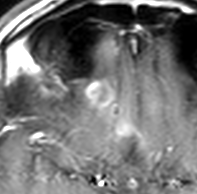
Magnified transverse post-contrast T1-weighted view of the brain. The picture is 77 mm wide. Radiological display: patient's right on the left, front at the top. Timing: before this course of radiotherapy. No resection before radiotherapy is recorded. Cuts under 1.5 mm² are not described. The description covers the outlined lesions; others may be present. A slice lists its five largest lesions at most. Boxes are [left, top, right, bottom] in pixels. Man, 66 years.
{"lesion 1": "enhancing lesion in the right frontal lobe, 13 × 11 mm, small non-enhancing parts; box [83, 81, 116, 109]"}